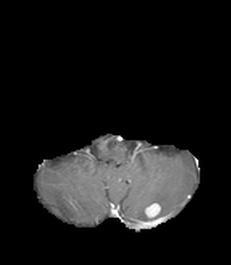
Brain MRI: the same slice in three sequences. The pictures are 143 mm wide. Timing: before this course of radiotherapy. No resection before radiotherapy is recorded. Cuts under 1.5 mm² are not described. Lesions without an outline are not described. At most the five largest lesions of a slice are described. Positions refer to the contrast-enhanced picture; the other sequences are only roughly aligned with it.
T1-weighted post-gadolinium image.
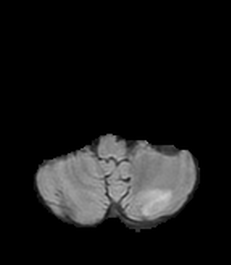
FLAIR image.
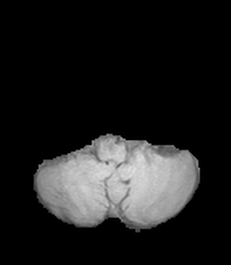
Pre-contrast T1-weighted image.
In the left cerebellar hemisphere there is a metastasis, 13 × 9 mm. Bright T2/FLAIR signal (edema or treatment change) of 24 × 17 mm surrounds it.